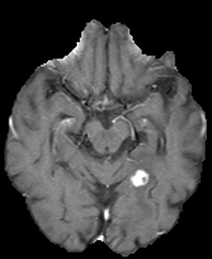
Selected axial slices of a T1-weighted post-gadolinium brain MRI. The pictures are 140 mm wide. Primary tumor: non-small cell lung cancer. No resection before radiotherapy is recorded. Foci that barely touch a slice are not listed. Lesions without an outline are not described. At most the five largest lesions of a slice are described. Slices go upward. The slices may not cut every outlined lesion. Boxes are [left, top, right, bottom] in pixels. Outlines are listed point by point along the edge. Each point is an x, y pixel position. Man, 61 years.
Slice 1: Enhancing metastasis near the tentorium on the left, 15 × 14 mm.
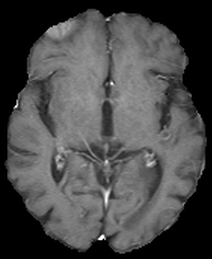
Slice 2: Poorly enhancing lesion in the left temporo-insular region, 9 × 7 mm, box [159, 130, 172, 140].
Number of metastases: two; total tumor volume 2.1 mL. The largest by volume, 15 × 14 mm, is near the tentorium on the left.